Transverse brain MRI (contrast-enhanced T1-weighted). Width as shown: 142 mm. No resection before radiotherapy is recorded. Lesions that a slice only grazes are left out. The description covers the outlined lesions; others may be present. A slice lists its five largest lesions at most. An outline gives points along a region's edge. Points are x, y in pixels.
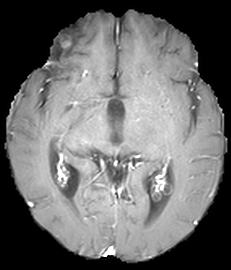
Findings: There is a thin, surface-based enhancing metastasis over the right frontal region, measuring 21 × 12 mm. Location in the picture: outline (56, 39) (67, 39) (72, 41) (73, 45) (66, 50) (66, 55) (56, 65) (48, 65) (47, 60) (50, 57) (50, 47) (52, 42).
Impression: Plaque-like enhancing deposit over the right frontal region.